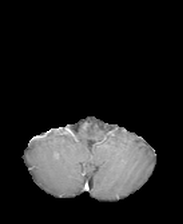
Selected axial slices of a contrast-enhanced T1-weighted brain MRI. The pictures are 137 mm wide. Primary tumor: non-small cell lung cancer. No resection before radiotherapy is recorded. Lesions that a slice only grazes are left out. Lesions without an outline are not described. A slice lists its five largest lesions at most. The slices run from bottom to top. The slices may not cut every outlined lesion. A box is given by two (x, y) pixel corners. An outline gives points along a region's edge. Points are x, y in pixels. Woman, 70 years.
Slice 1: Faint lesion in the right cerebellar hemisphere, 9 × 7 mm, outline (54, 151) (58, 151) (62, 154) (63, 157) (61, 160) (57, 161) (51, 157) (51, 154).
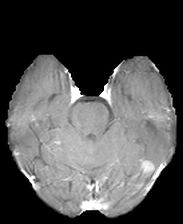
Slice 2: Enhancing lesion near the tentorium on the left, 15 × 10 mm, outline (140, 159) (142, 160) (147, 159) (151, 162) (153, 162) (154, 164) (154, 174) (153, 175) (146, 175) (140, 169) (140, 163) (139, 162).
The exam shows two outlined metastases, 1.3 mL in all. The largest by volume lies near the tentorium on the left and measures 15 × 10 mm.